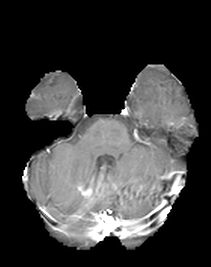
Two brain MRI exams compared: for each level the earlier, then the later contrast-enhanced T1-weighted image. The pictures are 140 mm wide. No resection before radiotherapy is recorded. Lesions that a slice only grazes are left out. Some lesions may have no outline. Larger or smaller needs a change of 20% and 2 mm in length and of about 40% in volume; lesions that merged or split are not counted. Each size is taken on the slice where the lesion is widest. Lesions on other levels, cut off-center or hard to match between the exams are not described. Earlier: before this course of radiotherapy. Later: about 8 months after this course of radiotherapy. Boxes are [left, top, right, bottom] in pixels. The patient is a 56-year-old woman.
Level 1, earlier: lesion in the right cerebellar hemisphere, 12 mm.
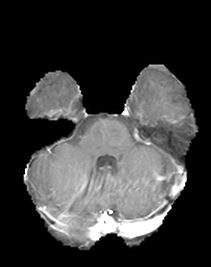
Level 1, later: the lesion in the right cerebellar hemisphere is no longer outlined (previously 12 mm).
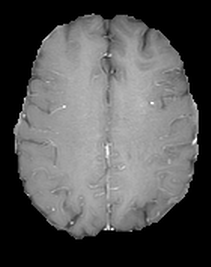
Level 2, earlier: no lesion outlined.
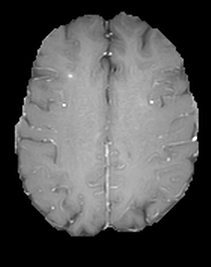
Level 2, later: the lesion in the right frontal lobe has newly appeared (5 mm), box [67, 73, 74, 78].
Findings: Outlined metastases on the whole exam: one earlier, one now. Their volume is 0.07 mL, previously 0.37 mL. Among the lesions described: one new and one no longer outlined.